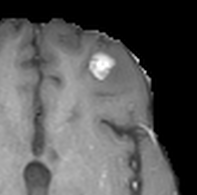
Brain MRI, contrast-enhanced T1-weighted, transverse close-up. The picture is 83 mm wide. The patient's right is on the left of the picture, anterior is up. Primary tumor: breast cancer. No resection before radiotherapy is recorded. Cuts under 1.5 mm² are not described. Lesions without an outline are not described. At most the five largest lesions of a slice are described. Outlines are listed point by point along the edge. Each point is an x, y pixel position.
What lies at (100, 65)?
An enhancing metastasis, 12 × 12 mm, lies in the left frontal lobe.
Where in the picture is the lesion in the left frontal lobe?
Outline 96,52 110,54 116,64 102,82 89,71 89,58.